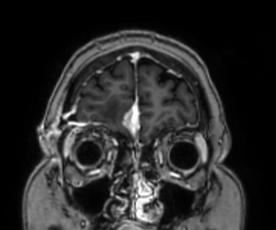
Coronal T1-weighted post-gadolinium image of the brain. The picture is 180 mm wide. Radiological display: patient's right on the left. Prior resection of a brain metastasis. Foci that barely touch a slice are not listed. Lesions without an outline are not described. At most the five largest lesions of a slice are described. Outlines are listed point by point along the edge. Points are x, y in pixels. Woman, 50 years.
{"lesion 1": "enhancing mass in the paramedian frontal region, 20 × 13 mm; outline (134, 104) (141, 113) (139, 117) (141, 125) (135, 134) (131, 134) (124, 129) (122, 122) (124, 114)"}